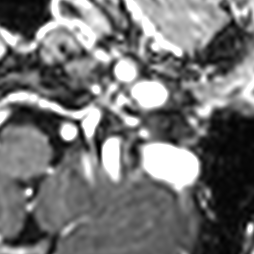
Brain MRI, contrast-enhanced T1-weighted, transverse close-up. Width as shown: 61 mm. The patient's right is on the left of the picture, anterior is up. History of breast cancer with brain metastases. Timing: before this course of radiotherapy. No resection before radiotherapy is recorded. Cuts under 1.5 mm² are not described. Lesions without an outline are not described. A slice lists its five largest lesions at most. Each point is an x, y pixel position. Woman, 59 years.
At the surface of the left cerebellar hemisphere there is an enhancing nodule, 7 × 4 mm. Location in the picture: (85, 166).